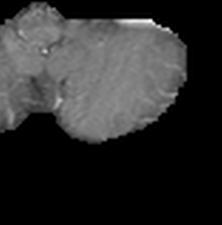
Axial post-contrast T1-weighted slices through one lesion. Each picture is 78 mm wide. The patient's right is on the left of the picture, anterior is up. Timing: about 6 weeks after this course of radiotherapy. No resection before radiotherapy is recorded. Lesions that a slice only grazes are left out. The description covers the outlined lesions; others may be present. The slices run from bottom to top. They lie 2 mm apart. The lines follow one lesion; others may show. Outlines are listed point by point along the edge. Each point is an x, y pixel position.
Slice 1: the lesion has no outline here.
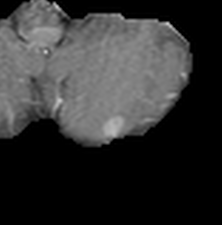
Slice 2: 9 × 7 mm, faint, outline (115, 114) (125, 119) (125, 127) (114, 137) (103, 135) (104, 121).
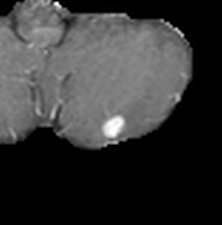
Slice 3: 10 × 8 mm, outline (114, 113) (123, 116) (127, 126) (123, 133) (113, 139) (107, 139) (101, 133) (101, 124) (105, 118).
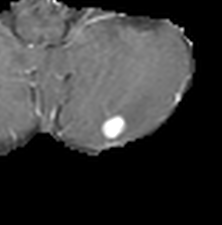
Slice 4: 10 × 8 mm, outline (114, 112) (124, 117) (128, 129) (118, 138) (107, 139) (101, 133) (101, 124).
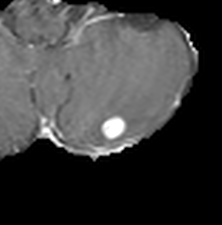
Slice 5: 10 × 8 mm, outline (112, 115) (123, 116) (127, 122) (127, 129) (118, 138) (107, 139) (103, 137) (101, 126) (104, 120).
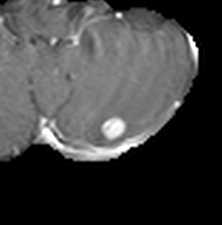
Slice 6: 10 × 8 mm, outline (111, 116) (118, 116) (127, 122) (127, 129) (119, 139) (107, 139) (101, 131) (102, 124).
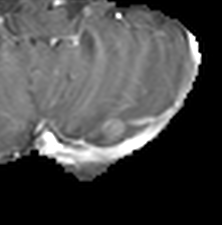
Slice 7: 8 × 6 mm, outline (110, 117) (124, 125) (123, 133) (112, 136) (105, 130) (104, 123).
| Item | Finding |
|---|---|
| Lesion | enhancing metastasis in the left cerebellar hemisphere |
| Size | 10 × 8 mm axial, 12 mm high, 0.59 mL |